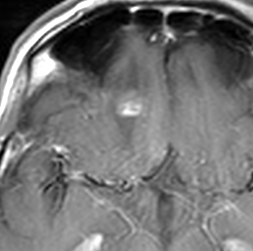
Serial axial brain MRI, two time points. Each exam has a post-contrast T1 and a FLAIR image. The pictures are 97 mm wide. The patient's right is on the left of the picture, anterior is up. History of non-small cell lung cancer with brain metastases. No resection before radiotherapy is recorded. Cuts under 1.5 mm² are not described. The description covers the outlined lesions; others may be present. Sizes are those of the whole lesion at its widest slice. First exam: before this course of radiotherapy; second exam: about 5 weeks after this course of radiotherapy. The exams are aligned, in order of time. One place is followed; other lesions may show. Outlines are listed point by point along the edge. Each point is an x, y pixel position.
First exam: 15 × 11 mm, 1.0 mL, outline 127,88 134,88 145,102 145,110 140,116 122,117 116,112 116,105.
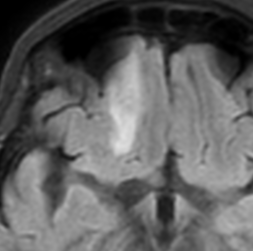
First exam, FLAIR: edema 40 × 15 mm at this level, 8.4 mL in all.
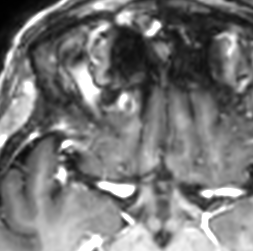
Second exam: 11 × 10 mm, 0.40 mL, outline 125,93 134,93 140,99 140,108 132,118 119,110 119,97.
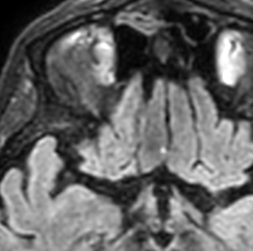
Second exam, FLAIR: edema 10 × 5 mm at this level, 7.9 mL in all.
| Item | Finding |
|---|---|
| Lesion | lesion in the right frontal lobe |
| Second exam | has shrunk from 15 to 11 mm (volume 1.0 to 0.40 mL) |